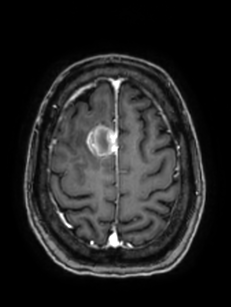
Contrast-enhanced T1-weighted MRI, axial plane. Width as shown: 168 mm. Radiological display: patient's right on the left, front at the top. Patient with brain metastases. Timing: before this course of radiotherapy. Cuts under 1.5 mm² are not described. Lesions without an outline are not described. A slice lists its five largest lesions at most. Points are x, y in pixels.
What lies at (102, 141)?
In the right frontal lobe there is an enhancing mass, 29 × 23 mm. Its center does not enhance, in keeping with necrosis.
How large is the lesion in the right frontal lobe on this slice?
About 29 × 23 mm.
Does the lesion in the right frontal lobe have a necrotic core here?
Yes, a necrotic core is outlined in it.